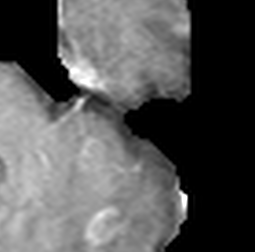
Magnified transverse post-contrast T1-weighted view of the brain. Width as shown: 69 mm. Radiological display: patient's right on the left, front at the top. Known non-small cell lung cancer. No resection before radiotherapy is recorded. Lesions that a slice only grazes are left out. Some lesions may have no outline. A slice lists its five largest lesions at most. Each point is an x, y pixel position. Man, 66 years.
- A faint lesion in the left posterior fossa measures 10 × 10 mm. In the picture: (88, 156).
- A metastatic lesion in the left cerebellar hemisphere measures 12 × 11 mm. Location in the picture: (102, 224).